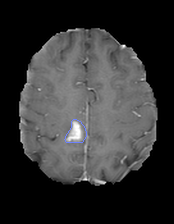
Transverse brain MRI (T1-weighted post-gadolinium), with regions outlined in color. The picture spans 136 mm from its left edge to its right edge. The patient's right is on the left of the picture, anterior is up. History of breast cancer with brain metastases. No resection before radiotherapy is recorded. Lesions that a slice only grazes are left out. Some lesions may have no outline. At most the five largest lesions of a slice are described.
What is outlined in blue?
A metastatic lesion, 19 × 16 mm, lies in the right frontoparietal region.